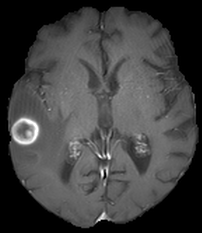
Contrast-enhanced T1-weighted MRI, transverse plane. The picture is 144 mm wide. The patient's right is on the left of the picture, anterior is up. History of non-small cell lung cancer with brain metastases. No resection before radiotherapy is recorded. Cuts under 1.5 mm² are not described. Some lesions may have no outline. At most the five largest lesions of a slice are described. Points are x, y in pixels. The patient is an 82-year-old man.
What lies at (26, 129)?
In the right temporoparietal region there is an enhancing metastasis, 23 × 23 mm. A necrotic, non-enhancing core lies within it.
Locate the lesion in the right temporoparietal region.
(26, 129).
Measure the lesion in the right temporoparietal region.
About 23 × 23 mm.